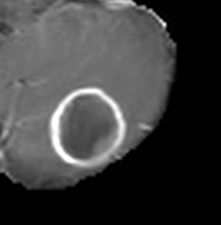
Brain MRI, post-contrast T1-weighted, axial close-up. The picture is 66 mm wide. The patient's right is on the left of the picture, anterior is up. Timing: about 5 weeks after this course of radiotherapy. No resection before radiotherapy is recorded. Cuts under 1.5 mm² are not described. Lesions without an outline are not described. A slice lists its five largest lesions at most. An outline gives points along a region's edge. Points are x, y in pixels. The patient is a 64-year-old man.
A ring-enhancing lesion, 25 × 23 mm, lies in the left cerebellar hemisphere. It is ring-enhancing with central necrosis. In the picture: outline 83,84 116,98 128,135 104,164 70,168 50,148 47,121.